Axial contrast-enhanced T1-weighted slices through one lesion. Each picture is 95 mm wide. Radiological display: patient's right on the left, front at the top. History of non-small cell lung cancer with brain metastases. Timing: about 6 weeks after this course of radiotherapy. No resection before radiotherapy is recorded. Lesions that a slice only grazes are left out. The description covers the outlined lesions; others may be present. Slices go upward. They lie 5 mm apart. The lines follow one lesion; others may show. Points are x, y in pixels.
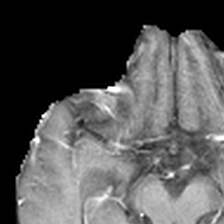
Slice 1: the lesion has no outline here.
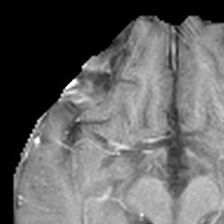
Slice 2: 33 × 16 mm, with a necrotic core, (90, 88).
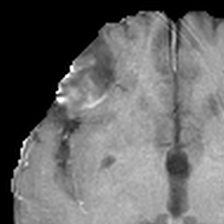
Slice 3: 34 × 20 mm, with a necrotic core, (94, 76).
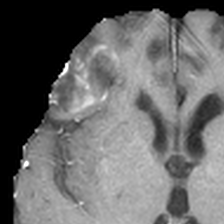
Slice 4: 40 × 23 mm, with a necrotic core, (91, 72).
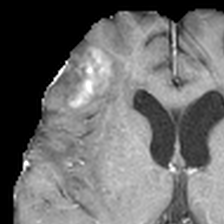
Slice 5: 36 × 22 mm, with a necrotic core, (89, 73).
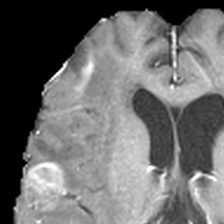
Slice 6: 35 × 16 mm, faint, (73, 82).
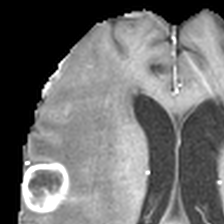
Slice 7: the lesion has no outline here.
The images show an enhancing metastasis in the right frontal lobe. Overall size: 40 × 23 mm axially, 28 mm craniocaudally; volume 13 mL. About 14% of the lesion is necrotic.